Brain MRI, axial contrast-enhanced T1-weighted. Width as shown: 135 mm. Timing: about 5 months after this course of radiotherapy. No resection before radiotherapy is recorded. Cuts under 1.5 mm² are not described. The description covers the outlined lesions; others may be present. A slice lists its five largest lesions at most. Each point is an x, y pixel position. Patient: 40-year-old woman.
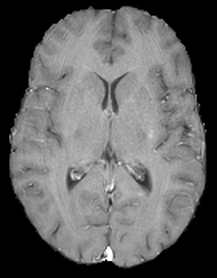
A faint lesion, 6 × 5 mm, lies in the left deep gray matter. Position: (152, 132).